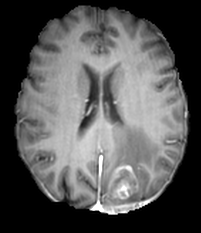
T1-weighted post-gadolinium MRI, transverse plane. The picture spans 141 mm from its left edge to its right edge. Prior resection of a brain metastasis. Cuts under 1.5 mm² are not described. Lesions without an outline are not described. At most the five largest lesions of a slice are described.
- Enhancing tissue at the operated site in the left parieto-occipital region measures 26 × 21 mm. Its center does not enhance.